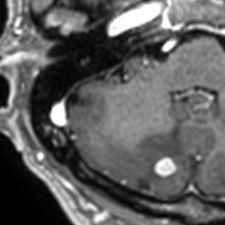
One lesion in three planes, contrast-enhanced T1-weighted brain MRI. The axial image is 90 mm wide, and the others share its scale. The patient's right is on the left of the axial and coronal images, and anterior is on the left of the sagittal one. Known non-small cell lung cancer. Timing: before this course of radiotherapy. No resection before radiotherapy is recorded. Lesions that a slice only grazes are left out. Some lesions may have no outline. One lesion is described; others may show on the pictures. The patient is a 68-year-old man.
Axial: 10 × 9 mm.
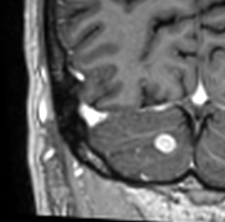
Coronal: 10 × 9 mm.
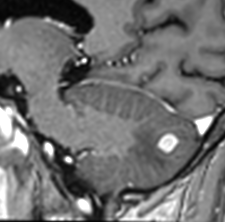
Sagittal: 9 × 8 mm.
- There is a metastasis in the right cerebellar hemisphere.
- Overall size: 10 × 9 mm axially, 8 mm craniocaudally; volume 0.33 mL.